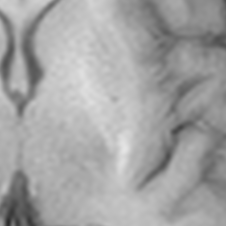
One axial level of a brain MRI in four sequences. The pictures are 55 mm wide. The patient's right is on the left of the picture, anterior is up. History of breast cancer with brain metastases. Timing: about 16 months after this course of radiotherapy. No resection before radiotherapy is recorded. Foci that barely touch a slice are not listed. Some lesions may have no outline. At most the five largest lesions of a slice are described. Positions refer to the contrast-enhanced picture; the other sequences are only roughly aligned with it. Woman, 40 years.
Unenhanced T1-weighted image.
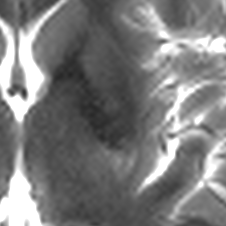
T2-weighted image.
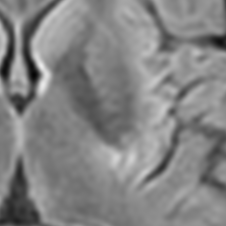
T2 FLAIR image.
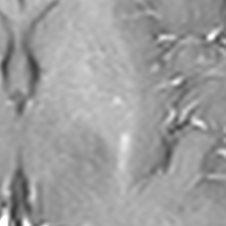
T1-weighted post-gadolinium image.
- There is an enhancing lesion in the left deep gray matter, measuring 7 × 4 mm. T2/FLAIR-bright signal of 5 mm, in keeping with edema, is outlined beside it.